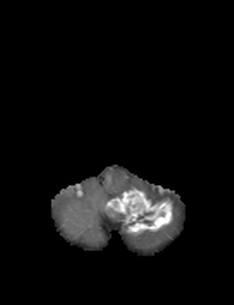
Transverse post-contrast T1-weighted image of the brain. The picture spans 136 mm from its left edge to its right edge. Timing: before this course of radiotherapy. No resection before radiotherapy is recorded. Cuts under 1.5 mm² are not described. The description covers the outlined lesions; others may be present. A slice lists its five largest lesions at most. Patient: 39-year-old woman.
- There is an enhancing metastasis in the left cerebellar hemisphere, measuring 40 × 26 mm. A small part of it does not enhance.